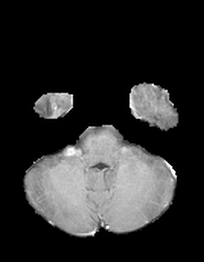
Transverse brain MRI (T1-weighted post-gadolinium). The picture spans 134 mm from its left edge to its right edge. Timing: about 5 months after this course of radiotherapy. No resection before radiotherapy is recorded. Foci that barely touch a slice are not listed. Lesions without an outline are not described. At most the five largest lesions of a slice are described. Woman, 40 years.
An enhancing metastasis at the surface of the right cerebellar hemisphere measures 8 × 6 mm.